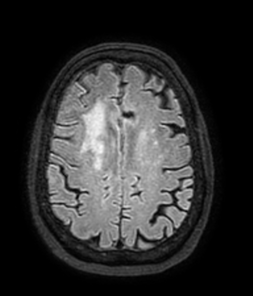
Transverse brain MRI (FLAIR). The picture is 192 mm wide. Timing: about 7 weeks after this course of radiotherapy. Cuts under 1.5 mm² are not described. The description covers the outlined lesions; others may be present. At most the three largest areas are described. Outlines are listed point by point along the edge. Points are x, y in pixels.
- An area of bright signal 58 × 26 mm across, edema or treatment change, touches no outlined lesion on this slice. Extent of the bright signal: outline 96,96 103,98 109,108 107,119 99,126 100,127 106,126 108,128 109,138 102,140 106,148 101,171 97,173 88,157 79,158 75,154 80,133 80,126 75,114 86,107.